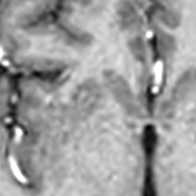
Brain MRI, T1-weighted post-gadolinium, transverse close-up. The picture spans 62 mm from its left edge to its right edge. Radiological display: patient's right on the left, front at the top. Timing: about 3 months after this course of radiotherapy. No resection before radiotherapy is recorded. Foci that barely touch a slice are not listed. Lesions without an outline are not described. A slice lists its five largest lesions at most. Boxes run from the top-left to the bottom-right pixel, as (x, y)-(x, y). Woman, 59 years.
There is a metastasis in the right insular region, measuring 4 mm. In the picture: box (40, 93)-(53, 106).